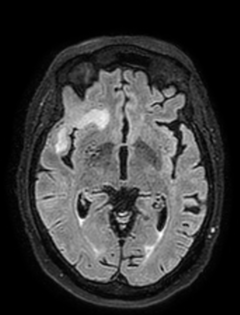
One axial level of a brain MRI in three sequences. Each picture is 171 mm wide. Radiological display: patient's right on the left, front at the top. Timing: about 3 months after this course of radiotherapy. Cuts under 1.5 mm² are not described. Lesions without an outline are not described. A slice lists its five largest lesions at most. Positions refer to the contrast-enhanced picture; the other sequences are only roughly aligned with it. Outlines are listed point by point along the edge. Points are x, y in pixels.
FLAIR image.
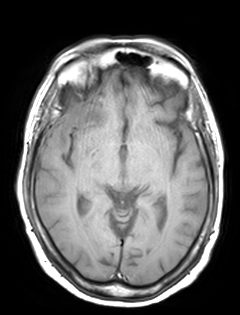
Unenhanced T1-weighted image.
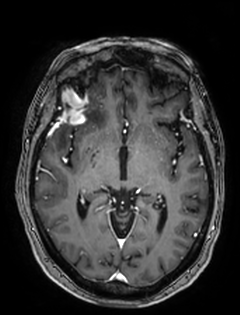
Post-contrast T1-weighted image.
There is a metastasis in the right frontotemporal region, measuring 29 × 22 mm. Bright T2/FLAIR signal (edema or treatment change) of 48 × 21 mm is outlined beside it. In the picture: outline (68, 87) (72, 88) (81, 98) (88, 98) (88, 104) (85, 107) (86, 110) (84, 112) (87, 121) (83, 125) (71, 126) (64, 123) (64, 114) (68, 111) (70, 106) (63, 101) (62, 97) (63, 92).